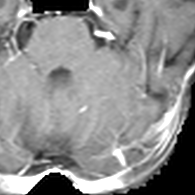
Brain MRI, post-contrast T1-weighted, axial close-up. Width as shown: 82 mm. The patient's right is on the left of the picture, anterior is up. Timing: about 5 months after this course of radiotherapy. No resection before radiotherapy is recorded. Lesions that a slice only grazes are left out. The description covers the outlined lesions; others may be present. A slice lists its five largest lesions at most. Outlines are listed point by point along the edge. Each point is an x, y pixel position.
There is a faint lesion in the left medial cerebellum, measuring 5 × 4 mm. Location in the picture: outline 86,104 89,106 89,110 84,114 79,114 78,108.